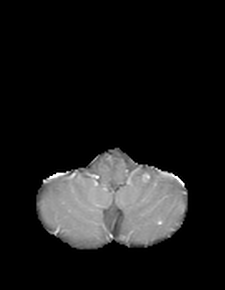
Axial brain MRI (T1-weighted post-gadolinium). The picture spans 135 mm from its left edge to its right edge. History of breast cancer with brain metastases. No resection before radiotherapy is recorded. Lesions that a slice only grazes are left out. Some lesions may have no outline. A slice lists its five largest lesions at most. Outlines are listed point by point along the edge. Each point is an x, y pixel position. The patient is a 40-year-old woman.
Findings: A faint lesion in the left cerebellar hemisphere measures 6 × 6 mm. In the picture: outline (143, 173) (148, 173) (150, 176) (147, 184) (140, 181).
Impression: Poorly enhancing lesion in the left cerebellar hemisphere.